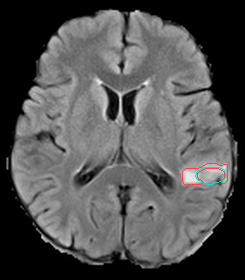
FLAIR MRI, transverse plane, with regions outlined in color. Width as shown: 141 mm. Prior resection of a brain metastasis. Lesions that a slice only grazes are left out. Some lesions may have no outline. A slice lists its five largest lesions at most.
Cyan: tumor; red: FLAIR-bright signal (edema or treatment change).
Outlined tumor tissue in the left temporoparietal region measures 17 × 10 mm. Bright T2/FLAIR signal (edema or treatment change) of 27 × 15 mm surrounds it.